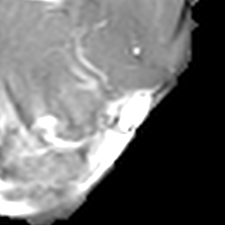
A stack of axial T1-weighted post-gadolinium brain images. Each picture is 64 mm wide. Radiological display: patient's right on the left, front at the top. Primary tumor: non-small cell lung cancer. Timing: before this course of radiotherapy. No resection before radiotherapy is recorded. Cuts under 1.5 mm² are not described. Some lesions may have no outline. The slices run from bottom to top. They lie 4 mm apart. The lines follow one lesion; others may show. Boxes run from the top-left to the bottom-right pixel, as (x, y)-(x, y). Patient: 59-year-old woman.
Slice 1: the lesion has no outline here.
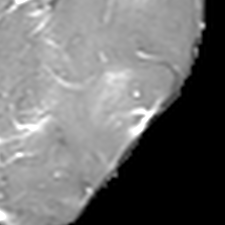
Slice 2: 20 × 12 mm, faint, box (84, 65)-(134, 132).
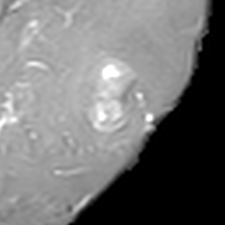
Slice 3: 23 × 15 mm, box (86, 55)-(135, 135).
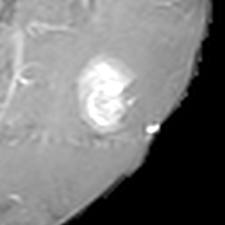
Slice 4: 23 × 19 mm, box (75, 54)-(139, 132).
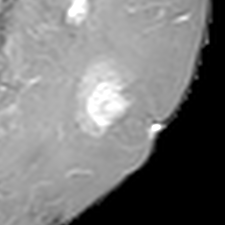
Slice 5: 25 × 17 mm, box (72, 54)-(138, 139).
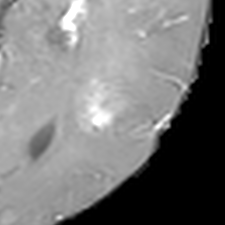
Slice 6: 18 × 16 mm, faint, box (72, 79)-(132, 136).
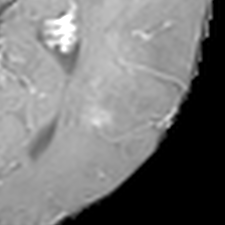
Slice 7: 9 × 7 mm, faint, box (83, 104)-(111, 129).
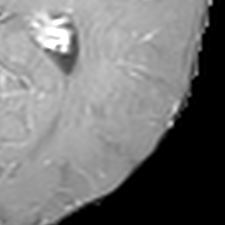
Slice 8: the lesion has no outline here.
- There is an enhancing lesion in the left cerebral hemisphere.
- Overall size: 25 × 17 mm axially, 24 mm craniocaudally; volume 4.6 mL.